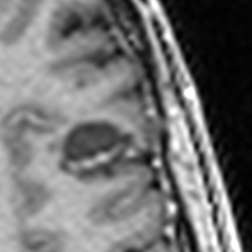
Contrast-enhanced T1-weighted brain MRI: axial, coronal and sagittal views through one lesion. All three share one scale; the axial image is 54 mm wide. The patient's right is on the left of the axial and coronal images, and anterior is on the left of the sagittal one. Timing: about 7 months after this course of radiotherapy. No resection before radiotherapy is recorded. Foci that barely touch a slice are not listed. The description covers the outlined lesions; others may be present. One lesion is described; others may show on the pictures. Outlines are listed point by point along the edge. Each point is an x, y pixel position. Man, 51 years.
Axial: 13 × 10 mm, faint, outline (79, 127) (104, 127) (118, 137) (111, 165) (98, 172) (68, 169) (59, 149).
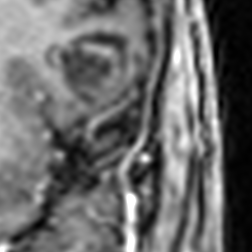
Coronal: 13 × 11 mm, faint, outline (67, 48) (88, 53) (113, 49) (119, 59) (115, 77) (92, 93) (69, 92) (58, 71).
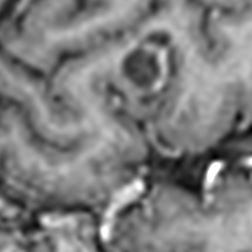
Sagittal: 11 × 10 mm, faint, outline (156, 48) (172, 51) (172, 75) (160, 92) (139, 92) (128, 80) (128, 61).
{"lesion": "largely necrotic lesion in the left frontal lobe", "size": "13 × 10 mm axial, 9 mm high, 0.61 mL", "necrotic core": "64%"}